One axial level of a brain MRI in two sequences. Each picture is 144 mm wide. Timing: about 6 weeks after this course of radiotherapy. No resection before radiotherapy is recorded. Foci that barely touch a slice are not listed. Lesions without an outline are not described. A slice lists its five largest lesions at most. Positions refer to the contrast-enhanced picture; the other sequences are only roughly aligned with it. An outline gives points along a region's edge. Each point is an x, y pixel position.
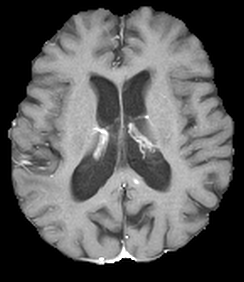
Contrast-enhanced T1-weighted image.
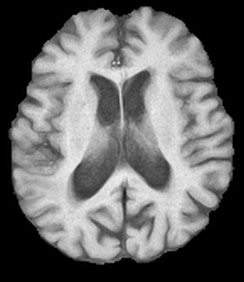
Pre-contrast T1-weighted image.
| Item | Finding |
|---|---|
| Outlined lesions | 2 |
| Lesion 1 | enhancing lesion in the right temporal lobe, 7 × 4 mm; outline 28,158 32,161 30,165 22,165 20,162 23,159 27,159 |
| Lesion 2 | metastasis in the left cerebral hemisphere, 6 × 5 mm; outline 132,177 136,177 140,183 138,185 132,184 130,182 130,178 |